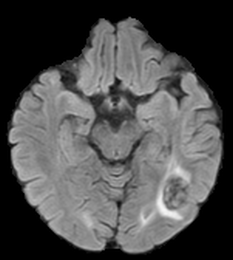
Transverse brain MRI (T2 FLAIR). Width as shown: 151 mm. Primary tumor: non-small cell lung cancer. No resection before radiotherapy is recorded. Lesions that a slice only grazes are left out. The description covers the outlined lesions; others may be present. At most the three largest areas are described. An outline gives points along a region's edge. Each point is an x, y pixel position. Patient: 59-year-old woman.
{"edema 1": "46 × 26 mm in the left cerebral hemisphere; outline 171,164 178,164 185,173 188,173 192,178 189,180 176,173 171,176 164,185 162,194 164,203 169,208 179,210 184,219 182,221 175,221 157,214 145,227 140,223 140,217 146,220 150,213 157,210 156,187 165,176"}